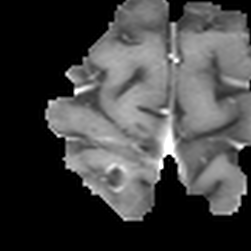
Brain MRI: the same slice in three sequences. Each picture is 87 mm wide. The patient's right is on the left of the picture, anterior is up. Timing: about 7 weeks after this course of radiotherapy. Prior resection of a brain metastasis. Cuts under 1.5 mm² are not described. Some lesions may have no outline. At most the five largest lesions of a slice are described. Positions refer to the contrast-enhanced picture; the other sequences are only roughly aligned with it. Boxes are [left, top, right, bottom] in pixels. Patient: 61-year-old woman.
Contrast-enhanced T1-weighted image.
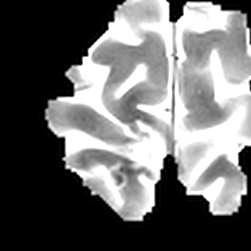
T2-weighted image.
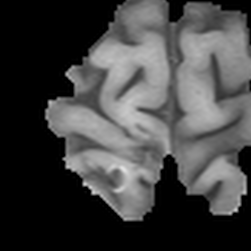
Unenhanced T1-weighted image.
Findings: There is a lesion in the right frontoparietal region, measuring 12 × 11 mm. Its enhancement is faint at this level. In the picture: box [103, 163, 135, 192].
Impression: Lesion in the right frontoparietal region.